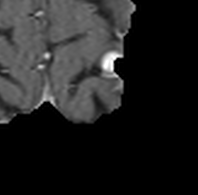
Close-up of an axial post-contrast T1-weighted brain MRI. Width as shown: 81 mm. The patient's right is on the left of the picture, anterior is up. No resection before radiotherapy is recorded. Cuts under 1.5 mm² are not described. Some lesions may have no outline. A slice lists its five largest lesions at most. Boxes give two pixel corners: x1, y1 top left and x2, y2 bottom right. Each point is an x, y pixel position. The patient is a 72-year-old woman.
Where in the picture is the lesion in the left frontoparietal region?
Box x1=99 y1=50 x2=121 y2=77.
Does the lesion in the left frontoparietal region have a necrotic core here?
No necrotic core is outlined in it.